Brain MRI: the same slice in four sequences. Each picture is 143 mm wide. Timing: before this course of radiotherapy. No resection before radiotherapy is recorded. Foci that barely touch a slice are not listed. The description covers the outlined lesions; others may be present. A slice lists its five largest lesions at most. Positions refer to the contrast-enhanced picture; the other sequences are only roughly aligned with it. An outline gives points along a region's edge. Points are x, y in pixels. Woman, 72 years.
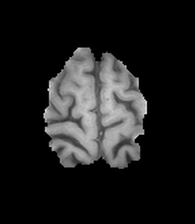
Pre-contrast T1-weighted image.
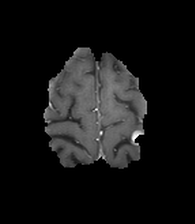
Post-contrast T1-weighted image.
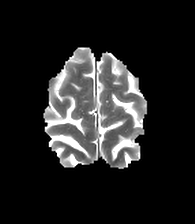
T2-weighted image.
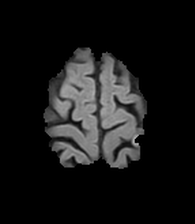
T2 FLAIR image.
- An enhancing metastasis in the left frontoparietal region measures 12 × 8 mm. No surrounding edema is seen on this slice. Position: outline 133,131 142,131 143,132 142,135 140,135 135,140 135,142 139,143 138,146 134,146 131,142 131,136.